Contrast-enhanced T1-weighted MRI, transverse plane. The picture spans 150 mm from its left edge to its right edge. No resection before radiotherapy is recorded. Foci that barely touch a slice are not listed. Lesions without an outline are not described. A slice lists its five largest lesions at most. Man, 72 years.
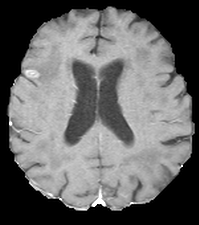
An enhancing metastasis, 12 × 8 mm, lies in the right frontal lobe.